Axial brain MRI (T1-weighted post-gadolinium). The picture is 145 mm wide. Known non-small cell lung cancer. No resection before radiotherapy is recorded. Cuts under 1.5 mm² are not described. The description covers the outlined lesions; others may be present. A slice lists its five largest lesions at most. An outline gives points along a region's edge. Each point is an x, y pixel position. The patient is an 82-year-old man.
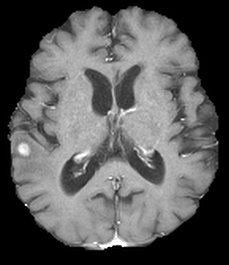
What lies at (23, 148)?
An enhancing lesion in the right temporal lobe measures 10 × 9 mm.
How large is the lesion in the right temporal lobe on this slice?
About 10 × 9 mm.
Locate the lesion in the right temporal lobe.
Outline 22,141 30,144 30,153 26,157 21,156 17,151 17,144.